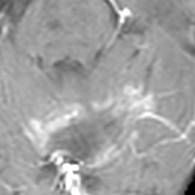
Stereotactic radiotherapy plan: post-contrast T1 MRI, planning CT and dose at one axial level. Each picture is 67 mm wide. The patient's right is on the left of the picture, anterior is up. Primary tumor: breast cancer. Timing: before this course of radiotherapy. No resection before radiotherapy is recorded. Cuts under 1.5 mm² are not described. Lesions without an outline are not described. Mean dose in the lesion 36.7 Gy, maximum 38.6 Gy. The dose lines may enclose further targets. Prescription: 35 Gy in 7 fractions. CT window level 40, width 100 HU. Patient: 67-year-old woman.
A lesion in the cerebellum on both sides of the midline measures 46 × 24 mm. Its enhancement is faint at this level.
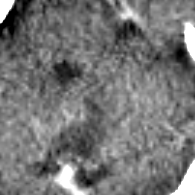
Planning CT at the same level.
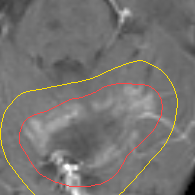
MRI with isodose lines: the red line is the prescription dose and the yellow line half of it.
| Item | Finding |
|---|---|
| Prescription line | encloses all or nearly all of the lesion on this slice |
| Covered by the prescription dose | 90% of the volume |